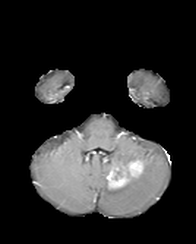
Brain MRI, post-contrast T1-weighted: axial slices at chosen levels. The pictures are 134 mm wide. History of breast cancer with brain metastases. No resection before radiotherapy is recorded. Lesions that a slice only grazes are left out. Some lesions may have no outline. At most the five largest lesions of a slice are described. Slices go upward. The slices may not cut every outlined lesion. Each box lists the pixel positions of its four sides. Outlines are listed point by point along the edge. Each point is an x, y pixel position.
Slice 1: Enhancing metastasis in the left cerebellar hemisphere, 33 × 20 mm.
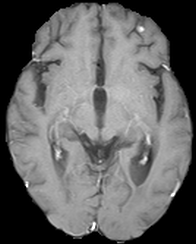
Slice 2: Enhancing nodule at the surface of the left frontal lobe, 6 × 6 mm.
{"metastases": "2, total 8.5 mL", "largest by volume": "33 × 20 mm in the left cerebellar hemisphere", "compartments": "1 supratentorial, 1 infratentorial"}